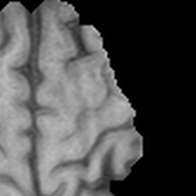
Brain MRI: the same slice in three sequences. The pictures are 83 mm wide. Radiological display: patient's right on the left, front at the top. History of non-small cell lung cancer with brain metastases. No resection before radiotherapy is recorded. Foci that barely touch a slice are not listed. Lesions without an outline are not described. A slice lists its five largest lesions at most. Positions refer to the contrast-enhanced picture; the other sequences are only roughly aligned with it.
Pre-contrast T1-weighted image.
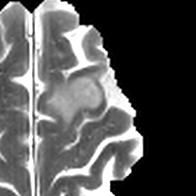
T2-weighted image.
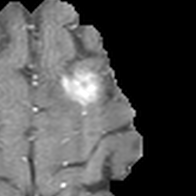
Contrast-enhanced T1-weighted image.
- There is an enhancing lesion in the left frontal lobe, measuring 21 × 17 mm. Edema of 16 × 12 mm is outlined next to it on this slice.